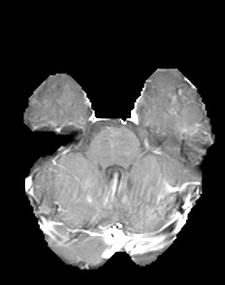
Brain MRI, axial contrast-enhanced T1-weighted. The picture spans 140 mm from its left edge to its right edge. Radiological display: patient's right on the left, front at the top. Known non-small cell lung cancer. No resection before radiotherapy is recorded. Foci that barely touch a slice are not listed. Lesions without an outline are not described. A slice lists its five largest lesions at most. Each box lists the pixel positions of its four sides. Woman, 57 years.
An enhancing metastasis, 5 mm, lies in the right cerebellar hemisphere. In the picture: box left=85, top=196, right=91, bottom=202.